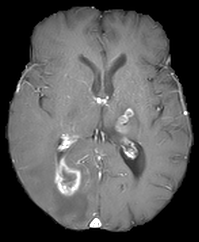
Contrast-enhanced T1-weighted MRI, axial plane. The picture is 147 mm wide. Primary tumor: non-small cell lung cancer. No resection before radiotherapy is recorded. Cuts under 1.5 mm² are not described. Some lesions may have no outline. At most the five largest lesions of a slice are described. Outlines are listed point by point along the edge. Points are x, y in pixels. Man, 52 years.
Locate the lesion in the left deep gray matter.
Outline 128,108 131,108 134,111 134,117 132,119 127,119 121,116.
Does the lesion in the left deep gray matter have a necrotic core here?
No necrotic core is outlined in it.